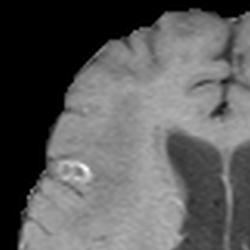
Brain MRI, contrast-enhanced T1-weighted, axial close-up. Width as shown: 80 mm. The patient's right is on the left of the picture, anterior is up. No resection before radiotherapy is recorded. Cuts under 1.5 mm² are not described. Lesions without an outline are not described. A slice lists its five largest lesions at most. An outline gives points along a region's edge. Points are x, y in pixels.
In the right frontal lobe there is an enhancing lesion, 12 × 8 mm. It is partly non-enhancing, probably from necrosis. Location in the picture: outline 62,161 82,161 88,164 93,170 92,179 88,183 69,183 61,179 58,165.